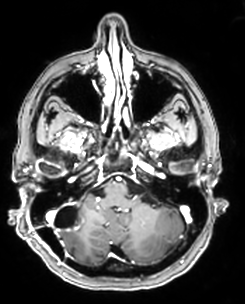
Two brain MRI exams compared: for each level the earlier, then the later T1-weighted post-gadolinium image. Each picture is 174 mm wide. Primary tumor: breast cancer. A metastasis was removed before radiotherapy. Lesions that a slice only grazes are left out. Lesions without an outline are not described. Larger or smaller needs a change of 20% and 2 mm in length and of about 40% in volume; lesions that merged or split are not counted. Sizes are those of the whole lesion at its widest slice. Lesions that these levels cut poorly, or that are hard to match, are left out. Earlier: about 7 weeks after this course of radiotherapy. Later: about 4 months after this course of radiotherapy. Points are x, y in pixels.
Level 1, earlier: enhancing tissue at the site of surgery over the right cerebellar hemisphere, 22 mm, (69, 229).
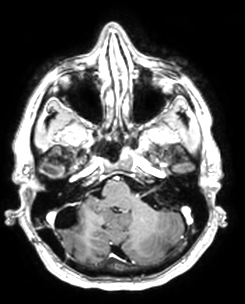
Level 1, later: the enhancing tissue at the site of surgery over the right cerebellar hemisphere has a volume of 0.10 mL, previously 0.63 mL, parts at (82, 219) and (65, 229).
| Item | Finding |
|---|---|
| Outlined metastases apart from tissue at the site of surgery | 0 earlier, 0 later |
| Their volume | 0 to 0 mL |